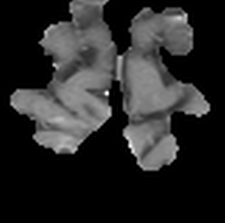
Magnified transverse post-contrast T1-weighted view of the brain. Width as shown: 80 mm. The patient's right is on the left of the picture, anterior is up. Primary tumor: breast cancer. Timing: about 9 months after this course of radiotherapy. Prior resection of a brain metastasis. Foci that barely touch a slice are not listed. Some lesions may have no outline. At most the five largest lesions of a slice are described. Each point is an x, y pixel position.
Findings: An enhancing metastasis, 7 × 6 mm, lies at the surface of the right frontoparietal region. Position: (63, 144).
Impression: Enhancing metastasis at the surface of the right frontoparietal region.